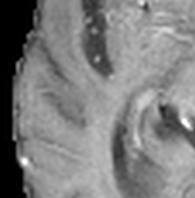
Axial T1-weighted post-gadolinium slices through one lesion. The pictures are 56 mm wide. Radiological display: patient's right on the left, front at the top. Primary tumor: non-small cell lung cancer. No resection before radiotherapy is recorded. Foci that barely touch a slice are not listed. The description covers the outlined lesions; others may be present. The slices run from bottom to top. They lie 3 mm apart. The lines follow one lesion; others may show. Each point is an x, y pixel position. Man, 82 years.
Slice 1: the lesion has no outline here.
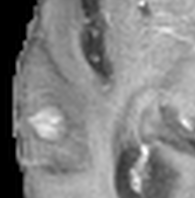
Slice 2: 11 × 11 mm, (48, 123).
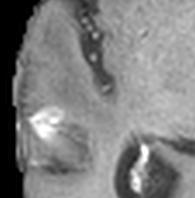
Slice 3: 13 × 10 mm, (48, 123).
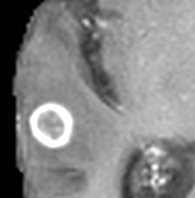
Slice 4: 15 × 13 mm, with a necrotic core, (51, 123).
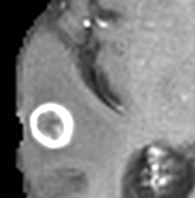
Slice 5: 14 × 13 mm, with a necrotic core, (51, 124).
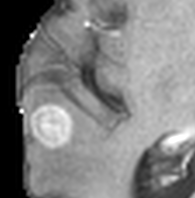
Slice 6: 14 × 12 mm, (52, 125).
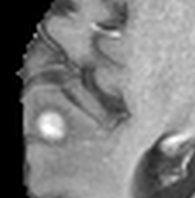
Slice 7: 10 × 9 mm, (50, 126).
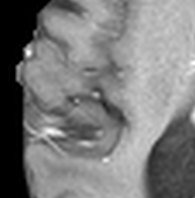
Slice 8: 7 × 4 mm, (50, 131).
There is a metastasis in the right temporal lobe. It measures 15 × 13 mm in the axial plane and 20 mm in total height, with a volume of 1.9 mL. The non-enhancing core makes up 14% of its volume.